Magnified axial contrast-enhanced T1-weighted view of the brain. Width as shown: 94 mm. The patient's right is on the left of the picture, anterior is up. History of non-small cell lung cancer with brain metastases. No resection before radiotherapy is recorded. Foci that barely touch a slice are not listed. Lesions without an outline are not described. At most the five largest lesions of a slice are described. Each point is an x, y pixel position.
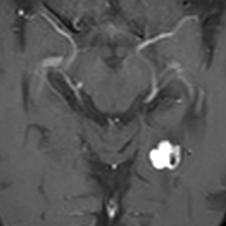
- In the left cerebral hemisphere there is a metastatic lesion, 16 × 13 mm. It is partly non-enhancing, probably from necrosis. Position: (166, 155).